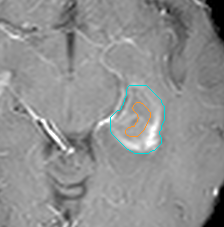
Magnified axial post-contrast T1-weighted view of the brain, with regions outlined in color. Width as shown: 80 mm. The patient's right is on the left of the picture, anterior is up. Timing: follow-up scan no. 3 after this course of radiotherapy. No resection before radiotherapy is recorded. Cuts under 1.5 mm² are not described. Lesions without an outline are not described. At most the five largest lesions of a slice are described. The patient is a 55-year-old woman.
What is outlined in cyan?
There is a lesion in the left cerebral hemisphere, measuring 25 × 21 mm.
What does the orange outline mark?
The necrotic core, 12 × 7 mm.